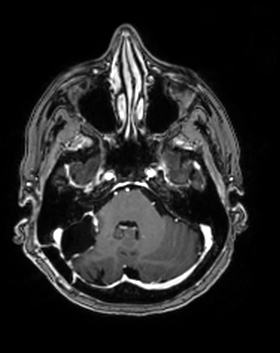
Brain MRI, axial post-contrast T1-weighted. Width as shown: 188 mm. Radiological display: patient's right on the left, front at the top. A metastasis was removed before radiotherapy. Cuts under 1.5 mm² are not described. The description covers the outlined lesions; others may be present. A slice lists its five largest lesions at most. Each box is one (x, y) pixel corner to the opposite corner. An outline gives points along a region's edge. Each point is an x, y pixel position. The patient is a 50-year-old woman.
Findings: There is enhancing tissue at the site of surgery over the right cerebellar hemisphere, measuring 5 × 3 mm. Location in the picture: outline 76,253 79,255 77,258 72,258 73,254. Outlined tissue at the operated site, 4 mm, lies in the right cerebellar hemisphere. It is faint on this slice. Position: box (89, 246) to (94, 251). Over the right cerebellar hemisphere there is enhancing tissue at the site of surgery, 14 mm long and up to 5 mm thick. Position: outline 91,212 97,215 100,221 100,229 96,233.
Impression: Enhancing tissue at the site of surgery over the right cerebellar hemisphere.